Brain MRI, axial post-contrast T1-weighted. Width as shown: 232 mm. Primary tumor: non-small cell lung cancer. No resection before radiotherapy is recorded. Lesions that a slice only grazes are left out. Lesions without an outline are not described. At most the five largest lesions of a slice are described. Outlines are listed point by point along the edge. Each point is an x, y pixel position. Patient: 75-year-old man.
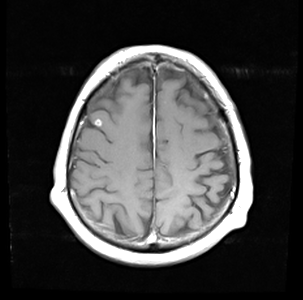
- In the right frontal lobe there is an enhancing nodule, 8 × 7 mm. Location in the picture: outline (97, 117) (104, 121) (101, 129) (93, 125).